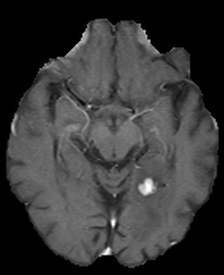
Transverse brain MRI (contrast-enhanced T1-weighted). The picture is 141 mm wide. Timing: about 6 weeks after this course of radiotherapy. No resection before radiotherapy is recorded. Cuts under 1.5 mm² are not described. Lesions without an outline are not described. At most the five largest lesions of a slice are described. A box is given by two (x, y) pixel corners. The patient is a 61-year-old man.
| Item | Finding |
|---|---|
| Lesion 1 | enhancing lesion near the tentorium on the left, 13 × 12 mm; box (138, 177)-(158, 197) |